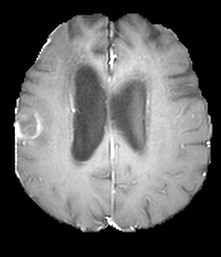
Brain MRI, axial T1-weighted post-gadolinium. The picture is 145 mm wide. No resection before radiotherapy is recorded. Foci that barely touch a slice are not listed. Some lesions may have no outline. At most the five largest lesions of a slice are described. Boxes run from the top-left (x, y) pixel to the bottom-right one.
A lesion, 19 × 19 mm, lies in the right frontoparietal region. In the picture: box (17, 113) to (44, 139).